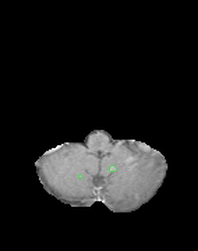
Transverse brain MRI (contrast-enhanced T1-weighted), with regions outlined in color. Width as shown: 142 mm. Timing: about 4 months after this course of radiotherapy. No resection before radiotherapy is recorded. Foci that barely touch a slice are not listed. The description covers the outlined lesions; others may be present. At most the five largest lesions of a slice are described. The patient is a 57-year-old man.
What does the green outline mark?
A poorly enhancing lesion in the right cerebellar hemisphere measures 3 mm. In the left medial cerebellum there is a poorly enhancing lesion, 5 mm.